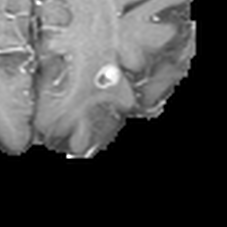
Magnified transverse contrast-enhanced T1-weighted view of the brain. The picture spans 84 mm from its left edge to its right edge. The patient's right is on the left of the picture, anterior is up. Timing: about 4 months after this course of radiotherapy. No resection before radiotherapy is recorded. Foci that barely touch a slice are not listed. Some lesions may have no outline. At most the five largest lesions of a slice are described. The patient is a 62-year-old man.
{"lesion 1": "enhancing lesion in the left parietal lobe, 12 × 9 mm, necrotic center"}